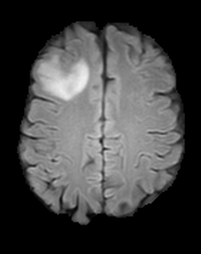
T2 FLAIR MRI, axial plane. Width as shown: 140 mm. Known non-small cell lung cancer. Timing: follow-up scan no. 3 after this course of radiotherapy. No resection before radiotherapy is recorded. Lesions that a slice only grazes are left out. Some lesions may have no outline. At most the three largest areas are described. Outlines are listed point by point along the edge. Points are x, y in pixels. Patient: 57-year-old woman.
- A lesion of 13 × 10 mm in the right frontal lobe has surrounding bright signal, in keeping with edema, over 36 × 30 mm. Extent of the bright signal: outline (55, 54) (59, 56) (60, 64) (57, 75) (61, 80) (68, 81) (74, 76) (71, 68) (79, 60) (83, 60) (89, 68) (87, 86) (70, 100) (63, 100) (46, 92) (41, 84) (41, 79) (46, 76) (40, 73) (40, 67) (48, 63).